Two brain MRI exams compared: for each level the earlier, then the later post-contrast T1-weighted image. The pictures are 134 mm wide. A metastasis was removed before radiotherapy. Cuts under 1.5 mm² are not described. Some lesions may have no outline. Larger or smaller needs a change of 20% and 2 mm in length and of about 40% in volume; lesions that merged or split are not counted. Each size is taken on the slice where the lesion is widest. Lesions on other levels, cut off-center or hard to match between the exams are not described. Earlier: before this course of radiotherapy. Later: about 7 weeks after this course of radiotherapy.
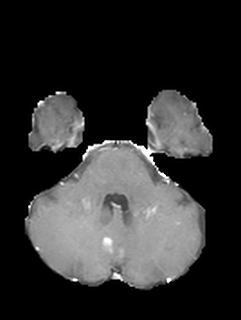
Level 1, earlier: lesion in the right medial cerebellum, 10 mm.
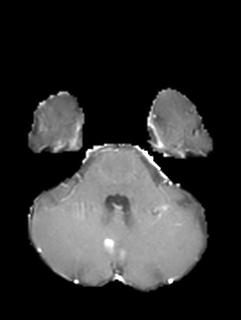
Level 1, later: the lesion in the right medial cerebellum measures 10 mm against 10 mm before (volume 0.30 to 0.47 mL).
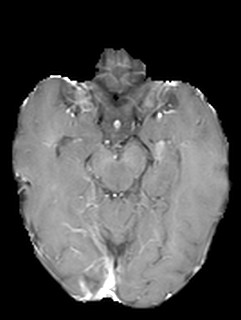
Level 2, earlier: enhancing tissue at the site of surgery in the right occipital lobe, 27 mm.
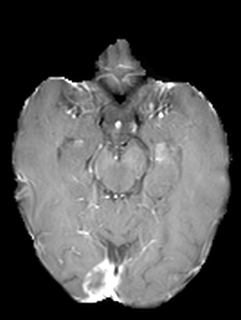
Level 2, later: the enhancing tissue at the site of surgery in the right occipital lobe measures 24 mm against 27 mm before (volume 4.5 to 3.1 mL).
- Lesions described: two.